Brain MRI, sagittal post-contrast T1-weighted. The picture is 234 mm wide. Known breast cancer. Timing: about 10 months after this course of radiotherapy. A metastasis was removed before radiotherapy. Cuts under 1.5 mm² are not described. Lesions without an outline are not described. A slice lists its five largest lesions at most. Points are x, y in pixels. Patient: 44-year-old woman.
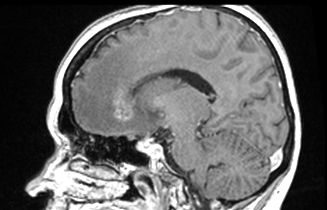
Findings: An enhancing lesion, 24 × 17 mm, lies in the right cerebral hemisphere. In the picture: (123, 110).
Impression: Enhancing metastasis in the right cerebral hemisphere.